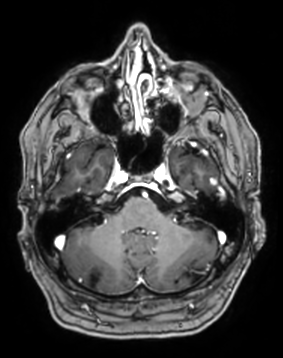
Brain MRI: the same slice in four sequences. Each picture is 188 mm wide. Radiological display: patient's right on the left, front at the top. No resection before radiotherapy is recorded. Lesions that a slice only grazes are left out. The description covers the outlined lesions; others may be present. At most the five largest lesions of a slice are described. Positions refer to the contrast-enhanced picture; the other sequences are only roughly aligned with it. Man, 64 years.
Post-contrast T1-weighted image.
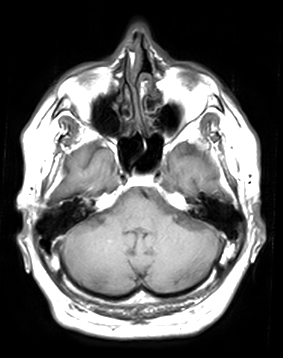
Pre-contrast T1-weighted image.
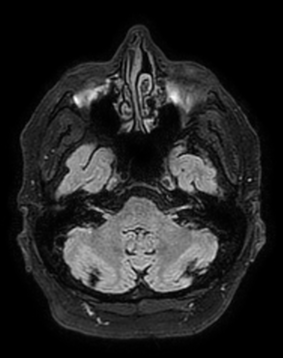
FLAIR image.
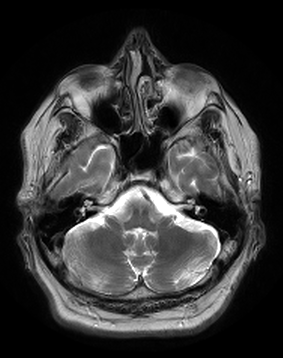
T2-weighted image.
There is a metastasis at the surface of the left temporal region, measuring 10 × 6 mm. No surrounding edema is seen on this slice.